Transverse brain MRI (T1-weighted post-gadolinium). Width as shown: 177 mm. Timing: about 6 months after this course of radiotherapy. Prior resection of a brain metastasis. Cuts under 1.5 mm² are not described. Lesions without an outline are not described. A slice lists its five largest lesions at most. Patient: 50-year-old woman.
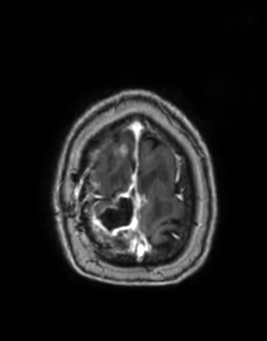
Findings: Enhancing tissue at the site of surgery in the right frontoparietal region measures 43 × 30 mm. Its center does not enhance.
Impression: Enhancing tissue at the site of surgery in the right frontoparietal region.